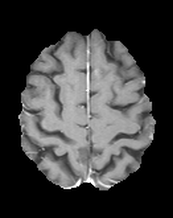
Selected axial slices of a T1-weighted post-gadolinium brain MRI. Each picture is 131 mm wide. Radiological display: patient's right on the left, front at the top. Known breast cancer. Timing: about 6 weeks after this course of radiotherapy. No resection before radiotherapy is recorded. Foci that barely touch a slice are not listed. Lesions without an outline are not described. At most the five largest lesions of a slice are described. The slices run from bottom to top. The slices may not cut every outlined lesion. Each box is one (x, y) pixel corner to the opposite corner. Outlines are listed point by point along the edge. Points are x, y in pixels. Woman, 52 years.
Slice 1: Lesion in the left frontal lobe, 9 × 5 mm, outline 98,67 101,71 101,78 95,76 95,69.
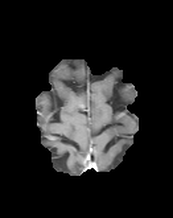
Slice 2: Faint lesion in the paramedian frontal region, 6 × 5 mm, outline 80,102 85,103 86,108 80,108 79,107.
Number of metastases: two; total tumor volume 0.42 mL. The largest by volume lies in the left frontal lobe and measures 9 × 5 mm.